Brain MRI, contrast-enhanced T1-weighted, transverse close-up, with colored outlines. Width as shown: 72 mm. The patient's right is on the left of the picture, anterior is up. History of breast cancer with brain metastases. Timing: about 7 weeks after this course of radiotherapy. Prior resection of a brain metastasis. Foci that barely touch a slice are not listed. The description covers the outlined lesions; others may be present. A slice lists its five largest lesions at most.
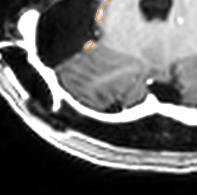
Orange: tumor.
- At the surface of the right cerebellar hemisphere there is enhancing tissue at the site of surgery, 3 mm.
- Outlined tissue at the site of surgery, 5 × 2 mm in the part shown, lies over the right cerebellar hemisphere. It barely stands out from the surrounding brain here.